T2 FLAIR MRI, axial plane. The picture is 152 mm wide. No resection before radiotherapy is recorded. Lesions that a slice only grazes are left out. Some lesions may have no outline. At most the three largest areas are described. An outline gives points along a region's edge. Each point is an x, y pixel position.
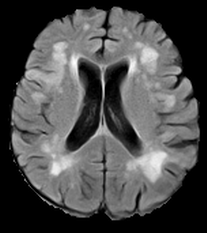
A lesion of 7 × 6 mm in the right frontal lobe has surrounding bright signal, in keeping with edema, over 25 × 11 mm. Extent of the bright signal: outline 29,69 36,69 46,75 49,73 56,74 57,75 57,84 55,86 49,87 46,83 39,78 34,79 35,75 32,71 31,71 27,75 27,76 30,79 33,80 27,80 24,74.